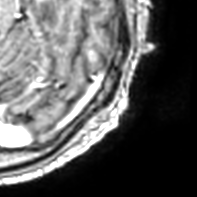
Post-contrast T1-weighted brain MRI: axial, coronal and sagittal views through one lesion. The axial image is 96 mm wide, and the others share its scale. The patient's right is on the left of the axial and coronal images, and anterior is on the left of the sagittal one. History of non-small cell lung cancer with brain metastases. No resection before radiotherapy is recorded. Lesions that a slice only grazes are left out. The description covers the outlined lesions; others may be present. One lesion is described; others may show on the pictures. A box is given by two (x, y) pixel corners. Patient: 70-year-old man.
Axial: 9 × 7 mm, box (85, 48)-(100, 63).
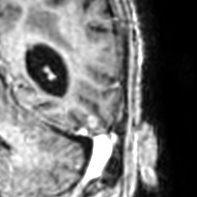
Coronal: 7 × 6 mm, box (86, 116)-(99, 129).
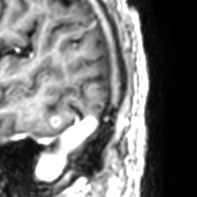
Sagittal: 7 × 7 mm, box (49, 116)-(62, 129).
There is a metastasis in the left temporal lobe. It measures 9 × 7 mm in the axial plane and 6 mm in total height, with a volume of 0.14 mL.